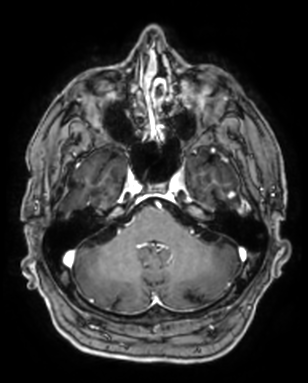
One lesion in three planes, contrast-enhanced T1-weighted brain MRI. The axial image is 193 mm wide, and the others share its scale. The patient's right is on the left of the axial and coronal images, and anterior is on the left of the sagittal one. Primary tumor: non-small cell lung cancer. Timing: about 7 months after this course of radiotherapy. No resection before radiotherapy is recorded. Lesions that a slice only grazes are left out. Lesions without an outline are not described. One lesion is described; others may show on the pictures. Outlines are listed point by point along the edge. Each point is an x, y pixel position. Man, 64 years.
Axial: 8 × 6 mm, outline 230,190 235,190 237,192 237,196 228,200 225,197.
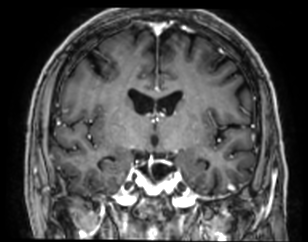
Coronal: 8 × 5 mm, outline 227,182 231,182 235,184 237,187 237,190 235,192 231,192 228,190 226,188 227,185.
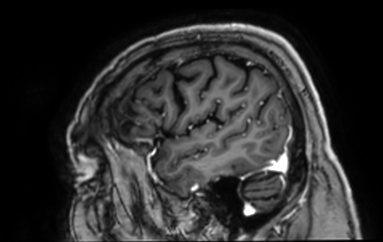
Sagittal: 8 × 5 mm, outline 195,182 200,184 200,188 196,192 190,193 190,187.
Findings: There is an enhancing metastasis in the left temporal lobe. Overall size: 8 × 6 mm axially, 7 mm craniocaudally; volume 0.13 mL.